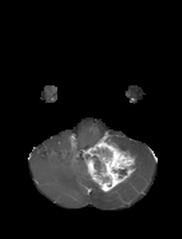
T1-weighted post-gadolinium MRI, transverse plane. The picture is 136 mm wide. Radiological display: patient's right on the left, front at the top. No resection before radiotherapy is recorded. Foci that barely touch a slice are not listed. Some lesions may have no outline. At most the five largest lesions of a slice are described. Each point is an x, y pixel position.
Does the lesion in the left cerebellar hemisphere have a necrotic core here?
Yes, a necrotic core is outlined in it.
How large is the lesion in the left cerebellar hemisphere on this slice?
About 43 × 42 mm.
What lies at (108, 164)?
A metastasis, 43 × 42 mm, lies in the left cerebellar hemisphere. It is partly non-enhancing, probably from necrosis.